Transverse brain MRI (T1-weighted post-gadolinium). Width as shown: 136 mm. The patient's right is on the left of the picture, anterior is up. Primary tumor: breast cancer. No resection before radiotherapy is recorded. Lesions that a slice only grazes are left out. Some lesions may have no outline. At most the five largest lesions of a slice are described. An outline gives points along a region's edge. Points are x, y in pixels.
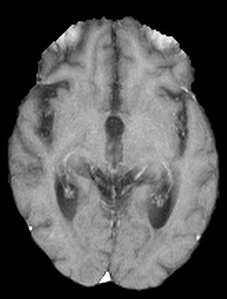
A metastasis at the surface of the left frontal lobe measures 8 × 5 mm. Position: outline (157, 38) (161, 38) (165, 46) (163, 51) (159, 50) (156, 46).